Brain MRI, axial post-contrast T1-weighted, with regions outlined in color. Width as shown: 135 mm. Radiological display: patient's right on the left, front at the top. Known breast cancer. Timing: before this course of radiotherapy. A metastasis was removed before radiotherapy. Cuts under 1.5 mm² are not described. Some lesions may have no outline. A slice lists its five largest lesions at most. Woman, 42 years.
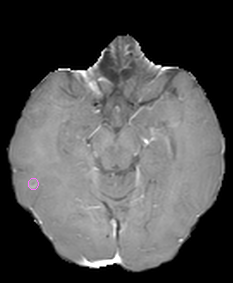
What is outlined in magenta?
A poorly enhancing lesion in the right temporal lobe measures 6 × 6 mm.